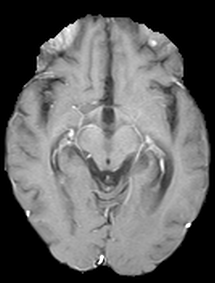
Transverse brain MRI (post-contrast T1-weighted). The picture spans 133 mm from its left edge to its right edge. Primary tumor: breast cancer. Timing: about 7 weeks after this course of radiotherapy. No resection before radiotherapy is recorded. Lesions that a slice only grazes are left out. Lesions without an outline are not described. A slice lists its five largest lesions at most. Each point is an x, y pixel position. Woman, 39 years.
- An enhancing nodule, 6 × 4 mm, lies at the surface of the left frontal lobe. Location in the picture: (152, 43).